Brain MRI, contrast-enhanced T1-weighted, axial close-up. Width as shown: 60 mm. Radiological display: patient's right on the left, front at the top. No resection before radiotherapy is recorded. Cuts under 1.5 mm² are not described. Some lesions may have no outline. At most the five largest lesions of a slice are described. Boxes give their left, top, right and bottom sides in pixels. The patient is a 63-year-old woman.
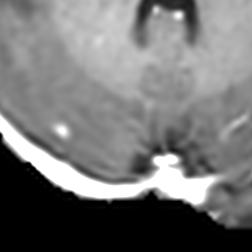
- There is an enhancing lesion near the tentorium on the right, measuring 7 × 5 mm. Position: box left=48, top=120, right=74, bottom=141.